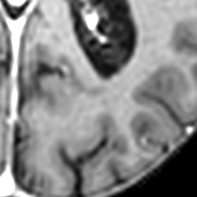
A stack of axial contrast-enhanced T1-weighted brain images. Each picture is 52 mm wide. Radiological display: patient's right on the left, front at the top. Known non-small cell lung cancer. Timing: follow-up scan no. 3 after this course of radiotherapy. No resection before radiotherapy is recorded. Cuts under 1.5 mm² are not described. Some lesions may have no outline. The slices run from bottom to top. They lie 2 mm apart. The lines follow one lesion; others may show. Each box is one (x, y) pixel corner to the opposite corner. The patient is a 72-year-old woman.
Slice 1: the lesion has no outline here.
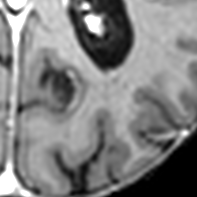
Slice 2: 10 × 8 mm, with a necrotic core, box (51, 70) to (82, 108).
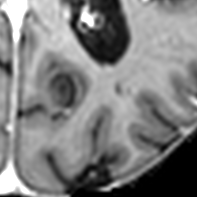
Slice 3: 13 × 11 mm, with a necrotic core, box (44, 66) to (82, 112).
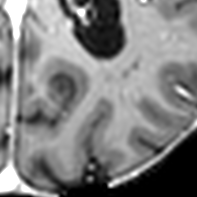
Slice 4: 11 × 10 mm, with a necrotic core, box (47, 66) to (82, 105).
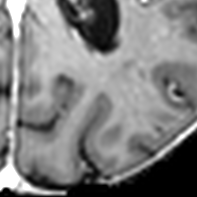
Slice 5: 7 × 7 mm, with a necrotic core, box (51, 67) to (78, 93).
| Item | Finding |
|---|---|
| Lesion | largely non-enhancing lesion in the left parieto-occipital region |
| Size | 13 × 11 mm axial, 8 mm high, 0.54 mL |
| Necrotic core | 52% |